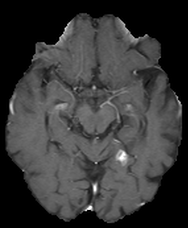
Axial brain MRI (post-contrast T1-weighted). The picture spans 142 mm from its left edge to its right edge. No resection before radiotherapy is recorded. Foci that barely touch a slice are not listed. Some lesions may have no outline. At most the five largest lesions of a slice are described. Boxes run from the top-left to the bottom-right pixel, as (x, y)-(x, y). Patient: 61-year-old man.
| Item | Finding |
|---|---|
| Lesion 1 | metastasis in the left temporo-occipital region, 14 × 12 mm; box (113, 149)-(128, 166) |